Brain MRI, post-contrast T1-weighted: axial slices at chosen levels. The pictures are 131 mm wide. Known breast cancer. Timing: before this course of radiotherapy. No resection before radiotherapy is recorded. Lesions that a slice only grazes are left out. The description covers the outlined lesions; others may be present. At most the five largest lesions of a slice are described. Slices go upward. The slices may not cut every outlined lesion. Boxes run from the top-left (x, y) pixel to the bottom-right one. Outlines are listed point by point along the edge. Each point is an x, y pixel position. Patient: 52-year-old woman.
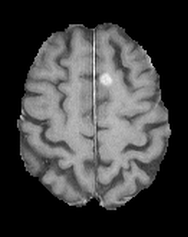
Slice 1: Enhancing lesion in the left frontal lobe, 11 × 9 mm.
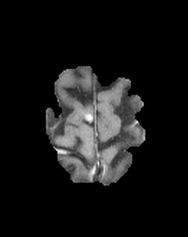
Slice 2: Enhancing metastasis at the surface of the paramedian frontal region, 9 × 8 mm.
Number of metastases: two; total tumor volume 0.89 mL. The largest by volume, 11 × 9 mm, is in the left frontal lobe.